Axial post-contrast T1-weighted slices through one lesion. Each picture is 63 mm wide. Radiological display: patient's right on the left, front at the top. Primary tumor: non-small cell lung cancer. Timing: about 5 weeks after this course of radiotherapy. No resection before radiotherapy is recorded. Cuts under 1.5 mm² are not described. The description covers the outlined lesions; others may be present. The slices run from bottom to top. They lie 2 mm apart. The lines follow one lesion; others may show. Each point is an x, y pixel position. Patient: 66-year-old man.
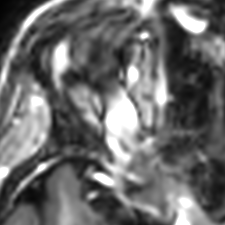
Slice 1: the lesion has no outline here.
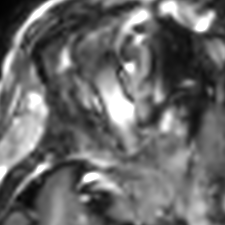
Slice 2: 5 × 4 mm, (166, 126).
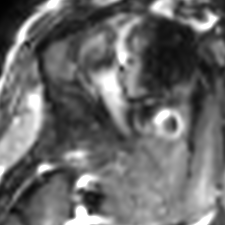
Slice 3: 11 × 10 mm, with a necrotic core, (169, 124).
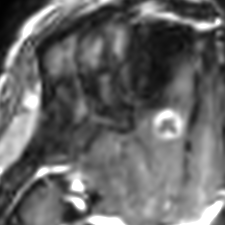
Slice 4: 10 × 10 mm, (167, 125).
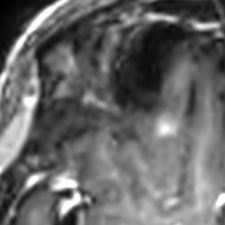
Slice 5: 8 × 8 mm, (166, 126).
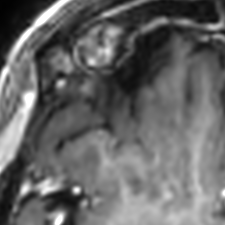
Slice 6: the lesion has no outline here.
- The images show an enhancing nodule in the right frontal lobe.
- Overall size: 11 × 10 mm axially, 8 mm craniocaudally; volume 0.40 mL.
- The non-enhancing core makes up 10% of its volume.